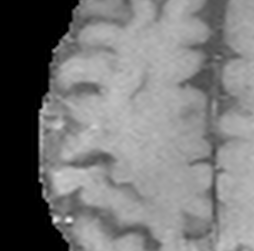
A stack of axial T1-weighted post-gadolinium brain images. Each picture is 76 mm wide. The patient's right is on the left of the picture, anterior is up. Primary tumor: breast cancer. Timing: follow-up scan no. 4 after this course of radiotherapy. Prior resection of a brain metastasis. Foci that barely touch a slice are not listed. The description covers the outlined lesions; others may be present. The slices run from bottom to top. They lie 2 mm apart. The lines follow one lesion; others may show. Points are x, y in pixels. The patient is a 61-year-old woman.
Slice 1: the lesion has no outline here.
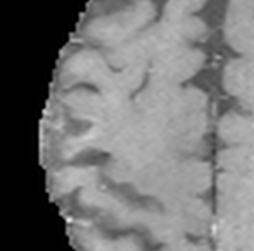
Slice 2: 11 × 9 mm, faint, (90, 123).
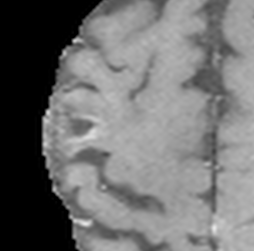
Slice 3: 14 × 12 mm, faint, (70, 142).
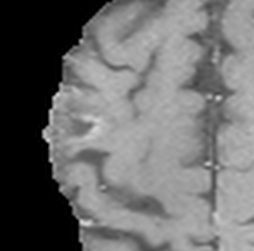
Slice 4: 13 × 12 mm, faint, (77, 140).
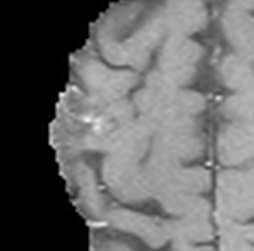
Slice 5: 11 × 7 mm, faint, (91, 122).
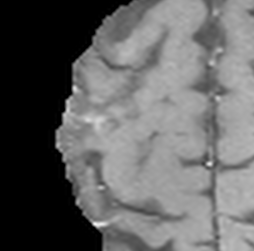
Slice 6: 8 × 6 mm, faint, (100, 120).
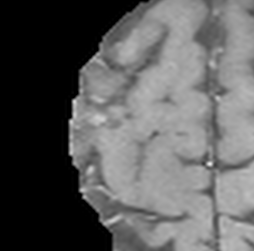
Slice 7: 4 mm, (97, 120).
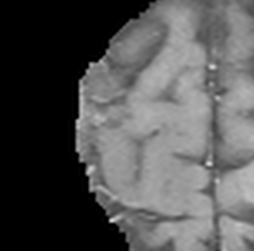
Slice 8: the lesion has no outline here.
- The images show enhancing tissue at the site of surgery in the right frontoparietal region.
- It measures 14 × 12 mm in the axial plane and 12 mm in total height, with a volume of 0.62 mL.